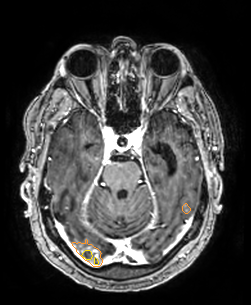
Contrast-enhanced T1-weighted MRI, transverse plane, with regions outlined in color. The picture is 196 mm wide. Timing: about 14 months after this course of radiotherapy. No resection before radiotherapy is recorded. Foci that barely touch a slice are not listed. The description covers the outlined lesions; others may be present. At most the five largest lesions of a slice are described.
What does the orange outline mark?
There is a ring-enhancing lesion in the right cerebral hemisphere, measuring 28 × 14 mm. It is partly non-enhancing, probably from necrosis. A metastasis in the left temporal lobe measures 7 × 6 mm.
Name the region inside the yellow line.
The necrotic core, 8 × 6 mm.